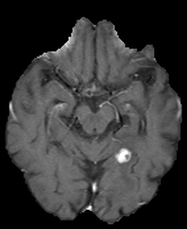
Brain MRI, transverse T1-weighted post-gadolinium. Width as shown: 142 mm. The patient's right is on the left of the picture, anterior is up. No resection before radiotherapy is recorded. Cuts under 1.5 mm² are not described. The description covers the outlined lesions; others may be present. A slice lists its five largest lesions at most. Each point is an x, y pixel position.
Findings: Near the tentorium on the left there is a metastasis, 15 × 14 mm. It is partly non-enhancing, probably from necrosis. Position: (123, 156).
Impression: Metastasis near the tentorium on the left.